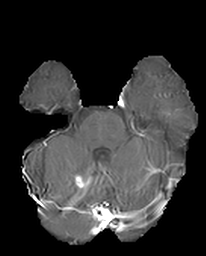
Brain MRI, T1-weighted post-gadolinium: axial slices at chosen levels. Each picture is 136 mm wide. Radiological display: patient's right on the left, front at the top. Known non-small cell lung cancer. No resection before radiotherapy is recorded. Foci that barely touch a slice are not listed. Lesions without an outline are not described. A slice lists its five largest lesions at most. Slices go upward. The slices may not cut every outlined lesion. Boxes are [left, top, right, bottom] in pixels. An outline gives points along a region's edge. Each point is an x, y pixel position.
Slice 1: Metastasis in the right cerebellar hemisphere, 10 × 7 mm, (78, 179).
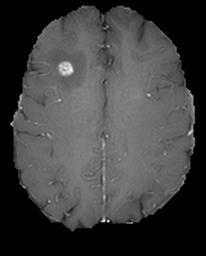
Slice 2: Metastasis in the right frontal lobe, 13 × 12 mm, (65, 68).
Number of metastases: two; total tumor volume 1.7 mL. The largest by volume lies in the right frontal lobe and measures 13 × 12 mm. Supratentorial: one; infratentorial: one.